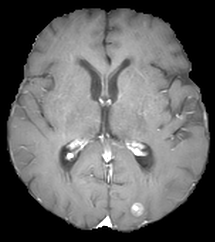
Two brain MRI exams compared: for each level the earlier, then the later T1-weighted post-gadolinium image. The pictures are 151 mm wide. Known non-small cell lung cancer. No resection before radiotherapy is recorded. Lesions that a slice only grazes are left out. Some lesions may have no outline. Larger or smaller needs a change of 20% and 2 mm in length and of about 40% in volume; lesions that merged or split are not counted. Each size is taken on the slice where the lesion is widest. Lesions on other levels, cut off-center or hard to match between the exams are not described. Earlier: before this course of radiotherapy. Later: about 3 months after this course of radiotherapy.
Level 1, earlier: lesion in the left parieto-occipital region, 12 mm.
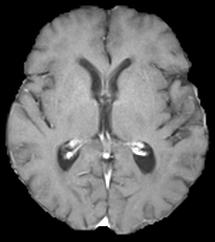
Level 1, later: the lesion in the left parieto-occipital region has no outline now; it measured 12 mm.
Among the lesions described: one no longer outlined.